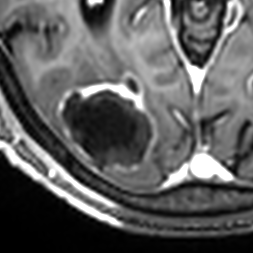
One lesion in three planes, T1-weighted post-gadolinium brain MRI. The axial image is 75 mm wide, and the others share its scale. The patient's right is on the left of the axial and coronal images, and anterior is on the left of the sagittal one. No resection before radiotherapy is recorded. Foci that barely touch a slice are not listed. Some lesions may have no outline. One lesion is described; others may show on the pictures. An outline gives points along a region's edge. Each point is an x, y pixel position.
Axial: 32 × 27 mm, outline 91,82 126,82 143,94 158,142 135,171 94,168 63,133 55,111 63,94.
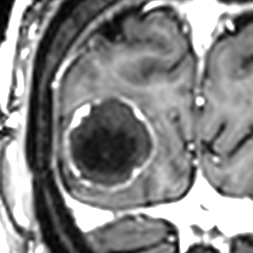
Coronal: 29 × 27 mm, outline 84,102 135,102 151,121 158,142 129,188 87,188 69,170 61,140.
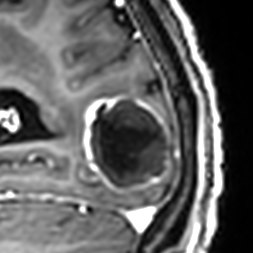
Sagittal: 32 × 28 mm, outline 105,95 146,99 164,117 172,163 160,184 110,191 89,170 82,111.
- There is a largely necrotic metastasis in the right parieto-occipital region.
- It measures 32 × 27 mm in the axial plane and 28 mm in total height, with a volume of 11 mL.
- The non-enhancing core makes up 66% of its volume.